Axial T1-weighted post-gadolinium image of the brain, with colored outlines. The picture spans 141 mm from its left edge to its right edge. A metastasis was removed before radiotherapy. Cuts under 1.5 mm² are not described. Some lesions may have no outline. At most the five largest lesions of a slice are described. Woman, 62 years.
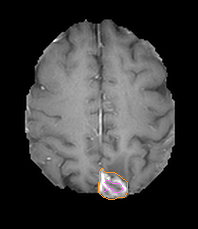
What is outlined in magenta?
The non-enhancing core, 13 × 7 mm.
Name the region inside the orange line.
Enhancing tissue at the operated site in the left parietal lobe measures 26 × 20 mm. Its center does not enhance.